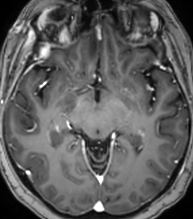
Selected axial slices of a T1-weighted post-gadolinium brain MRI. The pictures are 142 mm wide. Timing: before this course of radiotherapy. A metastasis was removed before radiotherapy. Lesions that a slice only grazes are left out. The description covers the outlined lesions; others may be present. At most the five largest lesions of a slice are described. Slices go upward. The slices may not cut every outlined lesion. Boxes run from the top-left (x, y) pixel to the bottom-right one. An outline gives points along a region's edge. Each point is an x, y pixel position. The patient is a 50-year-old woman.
Slice 1: Enhancing metastasis at the surface of the right frontal lobe, 10 × 8 mm, outline 48,48 51,50 50,58 47,60 43,60 40,58 39,54 41,51.
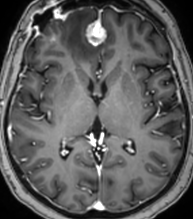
Slice 2: Metastasis in the paramedian frontal region, 20 × 17 mm, outline 98,19 107,31 107,38 99,46 92,46 88,42 85,31 87,26.
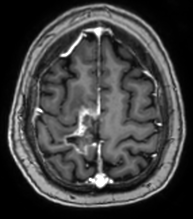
Slice 3: Enhancing tissue at the site of surgery over the right frontoparietal region, 36 mm long and up to 7 mm thick, outline 83,107 91,109 96,113 96,117 95,118 87,115 84,118 83,121 83,123 87,127 84,135 82,137 78,136 70,137 66,141 68,142 73,143 78,146 82,151 84,150 84,145 88,145 89,155 87,156 78,154 74,149 69,146 64,145 63,143 64,135 72,133 77,129 78,127 78,113 80,109.
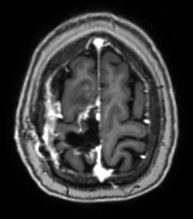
Slice 4: Outlined tissue at the operated site at the surface of the right frontoparietal region, 5 × 4 mm, outline 64,142 69,145 68,148 64,147; enhancing tissue at the operated site over the right frontoparietal region, 44 mm from end to end in three parts, parts at outline 72,149 77,149 78,151 82,152 82,154 79,156 75,156 74,153 72,152 and outline 88,105 94,106 90,110 88,114 88,118 83,119 81,121 80,122 83,126 83,130 81,133 78,133 77,132 79,128 78,116 85,110 and outline 91,149 97,149 97,152 95,153 93,164 88,163 85,159 85,155 88,154.
{"metastases": "2, total 3.1 mL", "largest by volume": "20 × 17 mm in the paramedian frontal region", "operated site": "over the right frontoparietal region, 36 × 26 mm"}